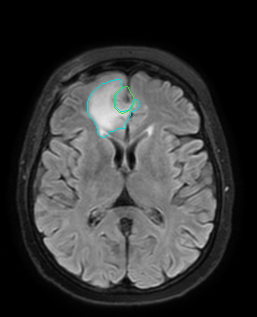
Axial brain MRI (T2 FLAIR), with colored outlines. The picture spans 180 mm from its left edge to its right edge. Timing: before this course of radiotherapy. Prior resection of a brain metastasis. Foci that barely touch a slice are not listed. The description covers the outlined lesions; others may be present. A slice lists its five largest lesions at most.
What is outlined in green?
In the paramedian frontal region there is a metastasis, 19 × 14 mm.
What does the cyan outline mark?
FLAIR-bright signal (edema or treatment change), covering 7.3 cm² of this slice.